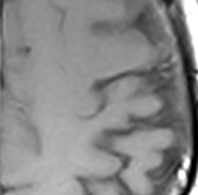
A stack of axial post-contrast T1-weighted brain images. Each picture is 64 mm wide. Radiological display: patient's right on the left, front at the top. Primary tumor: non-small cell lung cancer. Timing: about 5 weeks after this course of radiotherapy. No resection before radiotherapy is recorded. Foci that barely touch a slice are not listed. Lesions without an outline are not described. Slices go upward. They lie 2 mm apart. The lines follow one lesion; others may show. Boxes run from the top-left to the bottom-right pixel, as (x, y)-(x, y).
Slice 1: the lesion has no outline here.
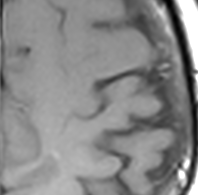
Slice 2: 3 mm, faint, box (52, 152)-(61, 159).
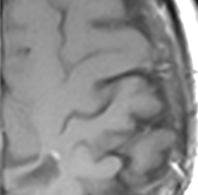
Slice 3: 4 mm, faint, box (52, 150)-(61, 159).
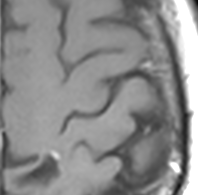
Slice 4: 4 mm, box (52, 150)-(61, 159).
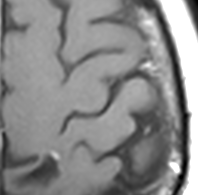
Slice 5: 4 mm, faint, box (51, 150)-(61, 160).
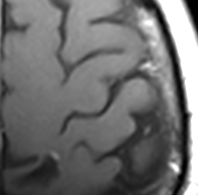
Slice 6: 3 mm, faint, box (52, 152)-(61, 159).
{"lesion": "enhancing lesion in the left frontoparietal region", "size": "4 mm axial, 9 mm high, 0.06 mL"}